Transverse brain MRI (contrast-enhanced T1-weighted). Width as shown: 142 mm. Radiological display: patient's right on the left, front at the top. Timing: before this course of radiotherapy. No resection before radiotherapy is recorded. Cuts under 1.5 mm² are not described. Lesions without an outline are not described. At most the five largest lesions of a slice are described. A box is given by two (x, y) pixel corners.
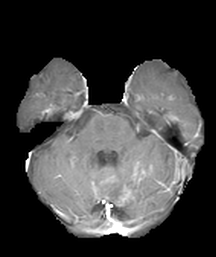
Findings: A lesion, 39 × 23 mm, lies in the cerebellum on both sides of the midline. It is faint on this slice. Position: box (87, 168)-(145, 206).
Impression: Poorly enhancing lesion in the cerebellum on both sides of the midline.